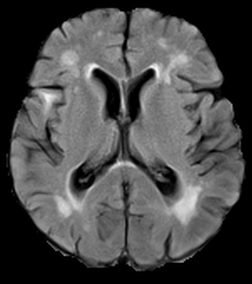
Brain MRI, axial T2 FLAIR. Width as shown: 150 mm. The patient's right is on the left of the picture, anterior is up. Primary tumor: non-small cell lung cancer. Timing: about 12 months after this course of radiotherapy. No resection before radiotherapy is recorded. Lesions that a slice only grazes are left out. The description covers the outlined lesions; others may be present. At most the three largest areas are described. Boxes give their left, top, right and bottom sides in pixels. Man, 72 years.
An area of bright signal 13 × 6 mm across, edema or treatment change, touches no outlined lesion on this slice. Extent of the bright signal: box left=33, top=88, right=52, bottom=105.